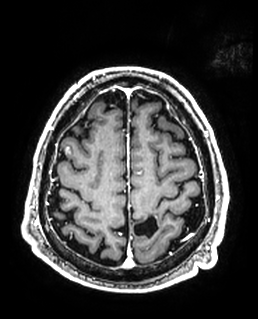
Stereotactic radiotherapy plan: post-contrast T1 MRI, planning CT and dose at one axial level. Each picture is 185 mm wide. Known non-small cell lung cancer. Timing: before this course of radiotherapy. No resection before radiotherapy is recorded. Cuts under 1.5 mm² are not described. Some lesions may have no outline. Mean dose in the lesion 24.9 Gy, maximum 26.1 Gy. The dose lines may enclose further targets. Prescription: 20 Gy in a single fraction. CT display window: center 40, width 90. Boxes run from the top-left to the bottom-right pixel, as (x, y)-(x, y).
In the right frontal lobe there is an enhancing metastasis, 8 × 7 mm. In the picture: box (64, 145)-(73, 156).
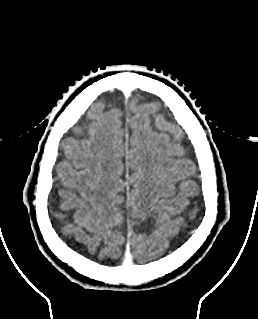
Planning CT at the same level.
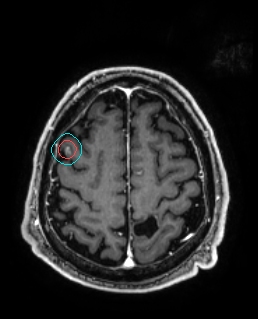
MRI with isodose lines: the red line is the prescription dose and the cyan line half of it.
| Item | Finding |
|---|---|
| Prescription line | encloses all or nearly all of the lesion on this slice |
| Covered by the prescription dose | 100% of the volume |
| Half-dose region | 22 × 21 mm |